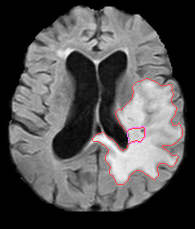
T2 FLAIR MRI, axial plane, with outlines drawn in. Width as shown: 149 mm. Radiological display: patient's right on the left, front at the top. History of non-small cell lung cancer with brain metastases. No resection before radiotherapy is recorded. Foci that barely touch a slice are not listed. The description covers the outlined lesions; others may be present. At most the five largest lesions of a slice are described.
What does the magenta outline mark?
There is a lesion in the left frontoparietal region, measuring 16 × 13 mm.
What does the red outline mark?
Edema, covering 27.5 cm² of this slice.